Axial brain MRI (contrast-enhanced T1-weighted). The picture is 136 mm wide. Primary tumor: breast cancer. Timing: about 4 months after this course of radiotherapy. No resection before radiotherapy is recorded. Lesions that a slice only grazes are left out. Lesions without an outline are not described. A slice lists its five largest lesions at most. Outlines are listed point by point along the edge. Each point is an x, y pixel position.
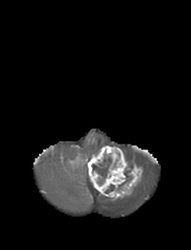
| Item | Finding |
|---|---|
| Lesion 1 | enhancing mass in the left cerebellar hemisphere, 41 × 38 mm, partly non-enhancing; outline (106, 145) (119, 147) (131, 168) (137, 164) (143, 169) (140, 183) (131, 194) (121, 199) (102, 196) (89, 177) (91, 155) |